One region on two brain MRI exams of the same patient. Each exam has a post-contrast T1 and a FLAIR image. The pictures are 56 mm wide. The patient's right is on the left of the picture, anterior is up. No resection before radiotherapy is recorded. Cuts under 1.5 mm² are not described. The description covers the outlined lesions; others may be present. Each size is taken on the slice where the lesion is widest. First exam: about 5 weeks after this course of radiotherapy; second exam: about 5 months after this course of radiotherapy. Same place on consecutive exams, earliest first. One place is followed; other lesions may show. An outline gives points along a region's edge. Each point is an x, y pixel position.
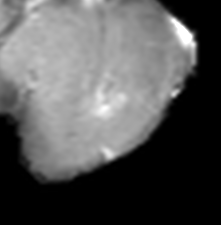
First exam: 13 × 11 mm, 0.90 mL, outline (105, 69) (112, 70) (114, 79) (125, 95) (125, 103) (104, 120) (90, 116) (85, 106) (85, 92) (90, 82).
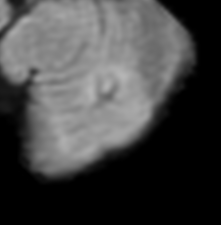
First exam, FLAIR: edema 17 × 14 mm at this level, 1.2 mL in all.
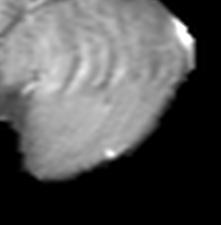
Second exam: no lesion outlined at this place.
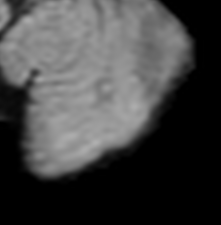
Second exam, FLAIR image.
- A metastasis in the left cerebellar hemisphere is followed.
- On the second exam, it has no outline now; it measured 13 mm.